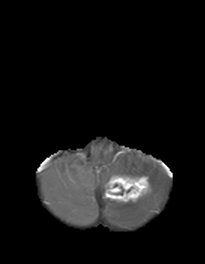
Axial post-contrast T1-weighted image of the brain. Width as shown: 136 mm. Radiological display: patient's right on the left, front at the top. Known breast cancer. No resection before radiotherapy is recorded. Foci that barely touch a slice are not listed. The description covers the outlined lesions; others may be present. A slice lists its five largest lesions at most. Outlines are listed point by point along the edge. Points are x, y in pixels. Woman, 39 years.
Findings: In the left cerebellar hemisphere there is an enhancing mass, 32 × 23 mm. A necrotic, non-enhancing core lies within it. In the picture: outline (115, 174) (147, 176) (150, 194) (136, 203) (109, 201) (105, 197) (106, 186).
Impression: Enhancing lesion in the left cerebellar hemisphere.